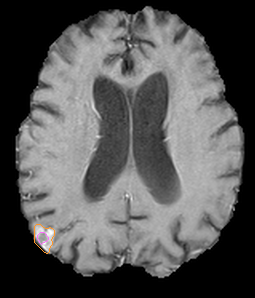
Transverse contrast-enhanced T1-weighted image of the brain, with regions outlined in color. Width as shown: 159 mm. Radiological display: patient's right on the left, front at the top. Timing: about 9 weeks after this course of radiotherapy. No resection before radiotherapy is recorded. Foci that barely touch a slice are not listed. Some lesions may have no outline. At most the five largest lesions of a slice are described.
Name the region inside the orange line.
In the right parieto-occipital region there is a metastasis, 19 × 14 mm. Its center does not enhance, in keeping with necrosis.
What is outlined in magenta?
The necrotic core, 7 × 7 mm.